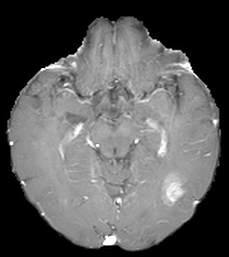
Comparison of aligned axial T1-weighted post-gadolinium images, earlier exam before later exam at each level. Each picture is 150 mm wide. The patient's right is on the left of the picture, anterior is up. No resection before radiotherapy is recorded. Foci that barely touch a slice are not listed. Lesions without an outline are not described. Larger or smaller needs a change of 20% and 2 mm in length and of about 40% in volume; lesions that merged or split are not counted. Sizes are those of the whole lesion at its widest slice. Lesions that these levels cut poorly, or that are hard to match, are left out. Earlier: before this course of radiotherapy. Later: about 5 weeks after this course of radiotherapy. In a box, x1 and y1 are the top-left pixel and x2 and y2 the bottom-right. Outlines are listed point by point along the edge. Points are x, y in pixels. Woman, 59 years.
Level 1, earlier: lesion in the left cerebral hemisphere, 25 mm.
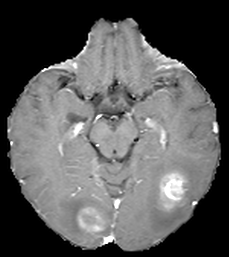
Level 1, later: the lesion in the left cerebral hemisphere measures 28 mm, previously 25 mm (volume 4.6 to 6.4 mL).
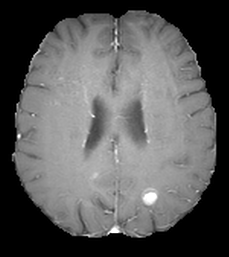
Level 2, earlier: lesion in the left parietal lobe, 16 mm, outline 148,187 153,187 158,190 158,201 151,207 146,207 140,201 142,190; lesion in the right parietal lobe, 5 mm, faint, box x1=91 y1=172 x2=97 y2=178.
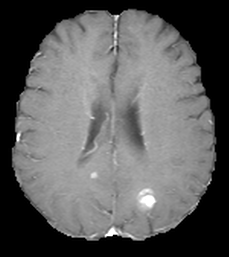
Level 2, later: the lesion in the left parietal lobe is about the same size (16 and 18 mm), outline 145,187 150,187 154,191 157,197 157,204 150,211 143,213 139,211 137,207 136,196 139,190; the lesion in the right parietal lobe measures 7 mm against 5 mm before (volume 0.13 to 0.19 mL), outline 92,171 100,173 96,181 89,178.
Among the lesions described: one stable.